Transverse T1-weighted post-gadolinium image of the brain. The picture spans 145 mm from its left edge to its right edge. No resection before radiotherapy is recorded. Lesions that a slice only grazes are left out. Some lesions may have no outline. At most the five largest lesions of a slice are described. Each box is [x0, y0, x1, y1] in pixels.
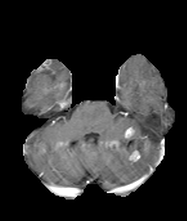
- An enhancing mass in the left cerebellar hemisphere measures 28 × 12 mm in two parts. In the picture: parts at box [123, 127, 135, 139] and box [129, 150, 141, 162].